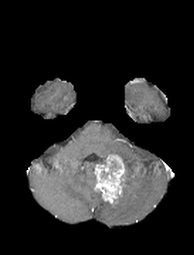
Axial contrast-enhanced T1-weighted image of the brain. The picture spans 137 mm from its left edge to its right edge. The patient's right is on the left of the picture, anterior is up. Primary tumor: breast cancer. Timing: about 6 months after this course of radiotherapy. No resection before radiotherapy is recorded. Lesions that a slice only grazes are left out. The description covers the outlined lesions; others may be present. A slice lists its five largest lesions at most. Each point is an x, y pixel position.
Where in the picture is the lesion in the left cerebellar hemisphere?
(115, 176).
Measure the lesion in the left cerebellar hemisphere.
About 40 × 33 mm.
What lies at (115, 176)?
There is an enhancing mass in the left cerebellar hemisphere, measuring 40 × 33 mm.